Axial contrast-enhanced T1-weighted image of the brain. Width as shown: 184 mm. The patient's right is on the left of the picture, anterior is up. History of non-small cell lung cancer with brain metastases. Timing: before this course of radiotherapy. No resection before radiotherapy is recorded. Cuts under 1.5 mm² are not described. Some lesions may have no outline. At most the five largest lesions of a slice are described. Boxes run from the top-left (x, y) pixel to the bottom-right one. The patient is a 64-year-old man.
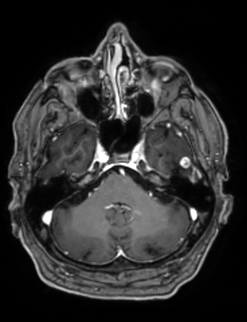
- There is an enhancing nodule in the left temporal lobe, measuring 11 × 9 mm. In the picture: box (179, 156) to (191, 169).